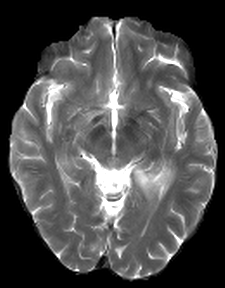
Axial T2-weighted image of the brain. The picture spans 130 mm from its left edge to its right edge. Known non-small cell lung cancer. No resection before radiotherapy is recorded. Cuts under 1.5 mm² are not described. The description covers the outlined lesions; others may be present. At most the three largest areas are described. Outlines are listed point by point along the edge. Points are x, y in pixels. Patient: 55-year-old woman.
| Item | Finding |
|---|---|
| Edema 1 | 27 × 21 mm in the left cerebral hemisphere; outline 136,167 140,168 144,174 151,180 153,180 156,177 165,174 171,168 175,169 178,179 174,187 160,203 159,199 164,189 163,187 157,192 155,197 149,202 138,190 136,184 131,179 131,172 |